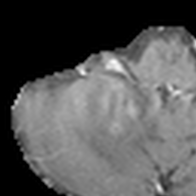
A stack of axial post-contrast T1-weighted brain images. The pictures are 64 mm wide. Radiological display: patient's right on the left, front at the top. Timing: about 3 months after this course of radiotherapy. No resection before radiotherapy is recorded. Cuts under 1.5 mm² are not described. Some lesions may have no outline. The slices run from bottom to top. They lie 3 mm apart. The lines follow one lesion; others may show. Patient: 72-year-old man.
Slice 1: the lesion has no outline here.
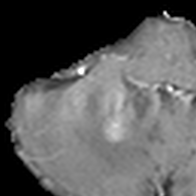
Slice 2: 9 × 8 mm.
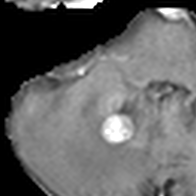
Slice 3: 13 × 11 mm.
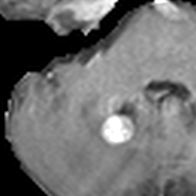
Slice 4: 11 × 11 mm.
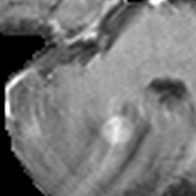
Slice 5: 11 × 10 mm.
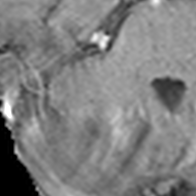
Slice 6: the lesion has no outline here.
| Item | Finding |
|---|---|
| Lesion | enhancing lesion in the right cerebellar hemisphere |
| Size | 13 × 11 mm axial, 14 mm high, 1.0 mL |